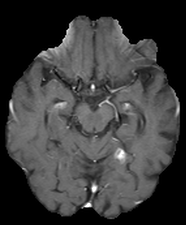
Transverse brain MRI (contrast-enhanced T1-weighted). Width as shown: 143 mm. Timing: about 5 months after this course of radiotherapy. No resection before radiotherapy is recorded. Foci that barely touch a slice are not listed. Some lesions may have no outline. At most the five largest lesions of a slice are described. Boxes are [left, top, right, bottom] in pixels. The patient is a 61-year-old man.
- In the left temporo-occipital region there is a metastasis, 13 × 12 mm. Position: box [112, 147, 127, 163].